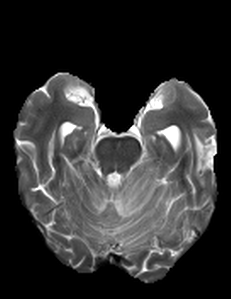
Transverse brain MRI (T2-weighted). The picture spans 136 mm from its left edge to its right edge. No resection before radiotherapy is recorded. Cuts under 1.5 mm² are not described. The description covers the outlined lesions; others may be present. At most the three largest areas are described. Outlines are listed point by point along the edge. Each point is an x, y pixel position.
{"edema 1": "49 × 44 mm; outline (136, 166) (145, 167) (152, 183) (164, 185) (165, 196) (152, 222) (133, 240) (124, 241) (119, 232) (98, 231) (91, 225) (88, 183) (91, 178) (100, 178) (103, 187) (111, 190)"}